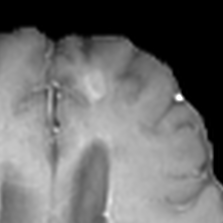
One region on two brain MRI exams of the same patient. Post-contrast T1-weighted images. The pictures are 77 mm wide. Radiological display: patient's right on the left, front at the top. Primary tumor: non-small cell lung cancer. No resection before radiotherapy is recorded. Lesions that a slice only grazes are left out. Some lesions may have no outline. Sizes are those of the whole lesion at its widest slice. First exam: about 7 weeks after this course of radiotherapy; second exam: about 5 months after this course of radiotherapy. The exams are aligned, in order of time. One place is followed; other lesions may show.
First exam: 10 × 8 mm, 0.49 mL, faint.
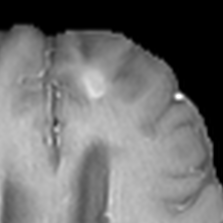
Second exam: 13 × 10 mm, 0.60 mL.
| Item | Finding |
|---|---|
| Lesion | metastasis in the left frontal lobe |
| Second exam | measures 13 mm against 10 mm before (volume 0.49 to 0.60 mL) |